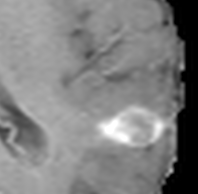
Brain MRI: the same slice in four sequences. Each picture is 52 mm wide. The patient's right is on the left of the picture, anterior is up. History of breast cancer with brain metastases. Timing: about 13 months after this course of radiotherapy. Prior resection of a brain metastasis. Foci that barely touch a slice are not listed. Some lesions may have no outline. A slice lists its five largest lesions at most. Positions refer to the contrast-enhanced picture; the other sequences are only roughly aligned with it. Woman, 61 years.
Post-contrast T1-weighted image.
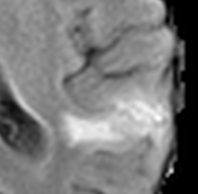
FLAIR image.
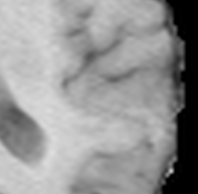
Unenhanced T1-weighted image.
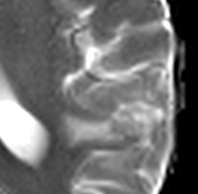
T2-weighted image.
Enhancing tissue at the operated site in the left temporoparietal region measures 21 × 12 mm. Bright T2/FLAIR signal (edema or treatment change) of 10 × 8 mm is outlined beside it.